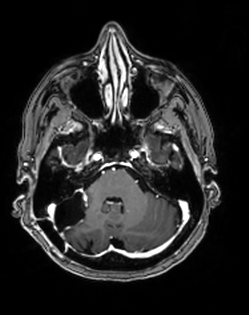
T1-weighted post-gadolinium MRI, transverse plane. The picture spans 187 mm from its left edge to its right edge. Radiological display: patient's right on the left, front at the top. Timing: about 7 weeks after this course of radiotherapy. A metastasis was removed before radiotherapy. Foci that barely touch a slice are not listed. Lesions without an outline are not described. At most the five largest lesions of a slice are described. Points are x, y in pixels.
{"lesion 1": "enhancing tissue at the operated site over the right cerebellar hemisphere, 5 × 4 mm; (66, 227)", "lesion 2": "enhancing tissue at the site of surgery in the right cerebellar hemisphere, 4 mm; (81, 221)", "lesion 3": "enhancing tissue at the operated site over the right cerebellar hemisphere, 14 mm long and up to 5 mm thick; (85, 197)"}